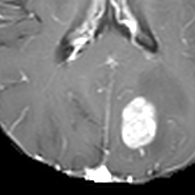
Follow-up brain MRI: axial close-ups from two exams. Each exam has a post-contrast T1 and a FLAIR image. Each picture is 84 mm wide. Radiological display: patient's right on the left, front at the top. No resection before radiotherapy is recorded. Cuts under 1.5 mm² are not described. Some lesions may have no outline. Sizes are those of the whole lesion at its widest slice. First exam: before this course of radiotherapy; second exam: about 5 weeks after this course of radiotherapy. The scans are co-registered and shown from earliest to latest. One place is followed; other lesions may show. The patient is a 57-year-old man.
First exam: 26 × 18 mm, 5.2 mL.
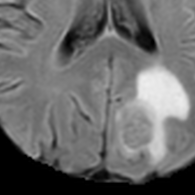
First exam, FLAIR: edema 40 × 24 mm at this level, 16 mL in all.
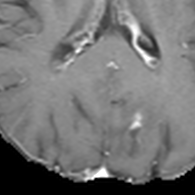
Second exam: 10 × 6 mm, 0.37 mL.
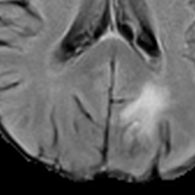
Second exam, FLAIR: edema 26 × 17 mm at this level, 4.6 mL in all.
{"lesion": "metastasis in the left parieto-occipital region", "second exam": "has shrunk from 26 to 10 mm (volume 5.2 to 0.37 mL)", "edema": "decreased, 16 to 4.6 mL"}